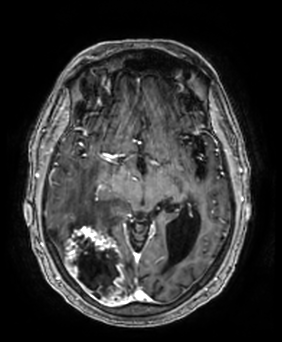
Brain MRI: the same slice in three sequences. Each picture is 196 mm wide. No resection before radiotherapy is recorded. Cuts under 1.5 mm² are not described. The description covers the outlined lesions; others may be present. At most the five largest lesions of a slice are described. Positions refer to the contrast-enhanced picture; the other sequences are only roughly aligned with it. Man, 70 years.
Contrast-enhanced T1-weighted image.
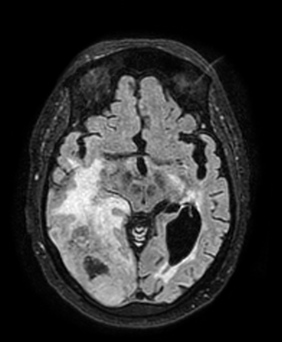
T2 FLAIR image.
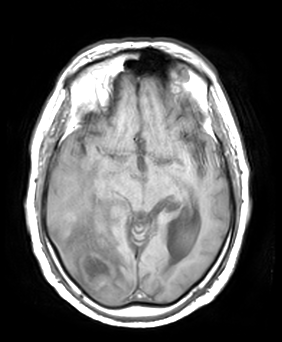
Pre-contrast T1-weighted image.
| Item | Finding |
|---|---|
| Lesion 1 | ring-enhancing lesion in the right cerebral hemisphere, 62 × 40 mm, rim-enhancing, edema 70 × 59 mm |